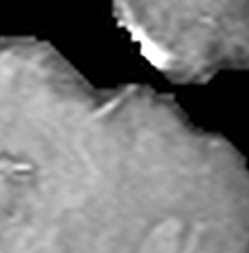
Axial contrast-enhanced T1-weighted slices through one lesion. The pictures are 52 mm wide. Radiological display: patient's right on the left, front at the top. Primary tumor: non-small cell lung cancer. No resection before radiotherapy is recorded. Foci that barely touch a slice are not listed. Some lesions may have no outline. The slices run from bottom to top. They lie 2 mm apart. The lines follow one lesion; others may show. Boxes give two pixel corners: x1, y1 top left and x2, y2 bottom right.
Slice 1: the lesion has no outline here.
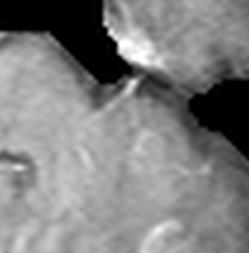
Slice 2: 10 × 10 mm, faint, box x1=123 y1=131 x2=161 y2=175.
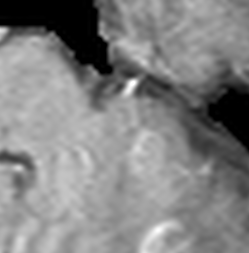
Slice 3: 11 × 10 mm, faint, box x1=122 y1=132 x2=166 y2=175.
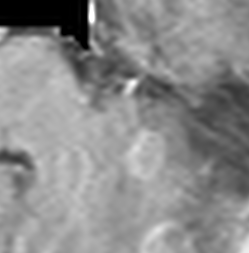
Slice 4: 11 × 10 mm, faint, box x1=122 y1=127 x2=166 y2=175.
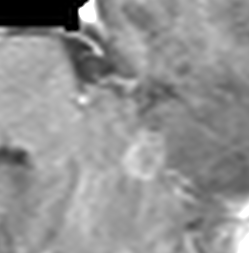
Slice 5: 12 × 11 mm, faint, box x1=122 y1=124 x2=166 y2=177.
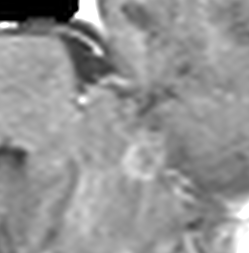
Slice 6: 13 × 11 mm, faint, box x1=122 y1=124 x2=170 y2=179.
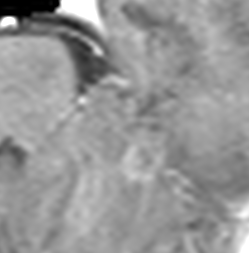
Slice 7: 12 × 9 mm, faint, box x1=118 y1=134 x2=166 y2=180.
{"lesion": "metastasis in the left posterior fossa", "size": "13 × 11 mm axial, 12 mm high, 0.83 mL"}